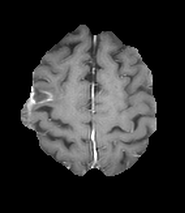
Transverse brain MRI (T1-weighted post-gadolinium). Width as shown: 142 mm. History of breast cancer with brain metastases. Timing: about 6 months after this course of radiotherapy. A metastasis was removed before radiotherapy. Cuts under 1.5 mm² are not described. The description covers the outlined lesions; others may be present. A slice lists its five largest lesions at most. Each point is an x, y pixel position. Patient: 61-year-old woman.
Findings: In the right frontoparietal region there is enhancing tissue at the operated site, 19 × 13 mm. Location in the picture: (50, 98).
Impression: Enhancing tissue at the site of surgery in the right frontoparietal region.